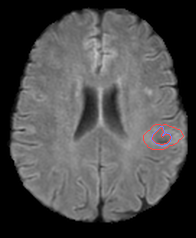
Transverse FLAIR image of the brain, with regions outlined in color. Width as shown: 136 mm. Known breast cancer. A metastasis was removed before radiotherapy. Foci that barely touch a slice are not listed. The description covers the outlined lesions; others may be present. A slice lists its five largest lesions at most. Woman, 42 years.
Blue: tumor; red: FLAIR-bright signal (edema or treatment change).
Outlined tumor tissue in the left parietal lobe measures 13 × 13 mm. Surrounding edema measures 27 × 17 mm on this slice.